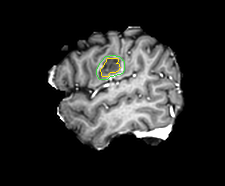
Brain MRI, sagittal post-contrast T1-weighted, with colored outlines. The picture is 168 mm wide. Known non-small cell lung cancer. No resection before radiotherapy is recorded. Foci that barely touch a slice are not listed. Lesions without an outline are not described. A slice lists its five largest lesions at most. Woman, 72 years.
Green: tumor; yellow: necrotic core.
A lesion in the right frontoparietal region measures 23 × 17 mm.